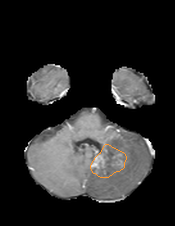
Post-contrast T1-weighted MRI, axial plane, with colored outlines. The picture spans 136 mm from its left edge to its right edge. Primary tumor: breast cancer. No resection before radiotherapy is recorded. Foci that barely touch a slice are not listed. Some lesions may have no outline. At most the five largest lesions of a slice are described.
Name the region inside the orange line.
A faint lesion, 29 × 24 mm, lies in the left cerebellar hemisphere.